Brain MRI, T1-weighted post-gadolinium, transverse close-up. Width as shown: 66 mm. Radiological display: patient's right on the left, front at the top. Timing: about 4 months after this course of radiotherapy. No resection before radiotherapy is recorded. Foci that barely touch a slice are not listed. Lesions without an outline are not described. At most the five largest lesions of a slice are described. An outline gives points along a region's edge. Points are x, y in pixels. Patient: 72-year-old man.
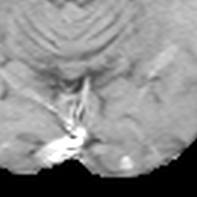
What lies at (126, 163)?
In the left occipital region there is a metastasis, 6 × 6 mm.
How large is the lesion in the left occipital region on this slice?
About 6 × 6 mm.
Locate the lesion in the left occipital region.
Outline 124,156 134,158 136,161 134,170 124,172 118,168 118,160.